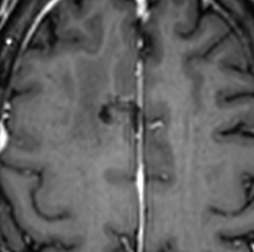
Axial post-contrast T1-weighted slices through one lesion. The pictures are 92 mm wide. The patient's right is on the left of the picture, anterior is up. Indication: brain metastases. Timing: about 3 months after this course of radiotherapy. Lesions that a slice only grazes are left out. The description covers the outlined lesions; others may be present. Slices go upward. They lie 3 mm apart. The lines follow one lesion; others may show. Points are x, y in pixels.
Slice 1: the lesion has no outline here.
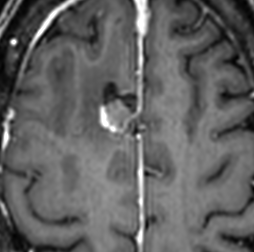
Slice 2: 14 × 13 mm, with a necrotic core, (115, 116).
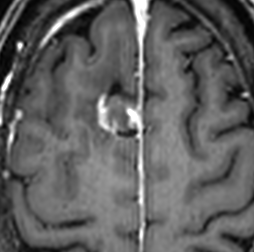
Slice 3: 21 × 14 mm, with a necrotic core, (114, 115).
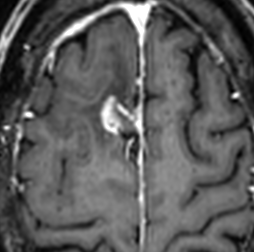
Slice 4: 19 × 13 mm, with a necrotic core, (120, 122).
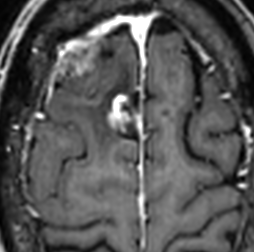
Slice 5: 14 × 9 mm, (117, 118).
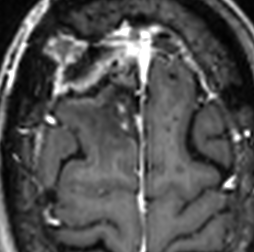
Slice 6: 12 × 6 mm, (124, 124).
{"lesion": "enhancing lesion in the right frontal lobe", "size": "21 × 14 mm axial, 15 mm high, 1.6 mL", "necrotic core": "26%"}